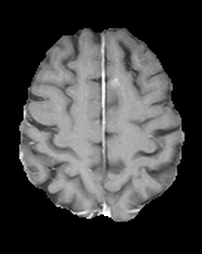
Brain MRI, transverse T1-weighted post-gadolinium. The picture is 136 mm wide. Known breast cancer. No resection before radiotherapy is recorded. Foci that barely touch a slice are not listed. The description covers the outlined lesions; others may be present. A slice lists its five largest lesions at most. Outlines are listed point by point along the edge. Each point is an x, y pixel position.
- There is a lesion in the left frontal lobe, measuring 7 × 5 mm. It barely stands out from the surrounding brain here. In the picture: outline 113,79 119,79 120,85 113,86 111,83.